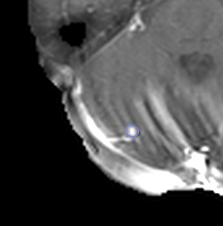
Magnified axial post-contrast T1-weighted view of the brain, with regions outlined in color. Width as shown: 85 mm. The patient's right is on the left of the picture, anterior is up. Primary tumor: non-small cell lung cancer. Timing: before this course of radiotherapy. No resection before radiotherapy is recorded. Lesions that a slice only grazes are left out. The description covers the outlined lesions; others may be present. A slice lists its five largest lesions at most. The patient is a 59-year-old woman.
Blue: tumor.
{"lesion 1": "enhancing nodule near the tentorium on the right, 5 mm"}